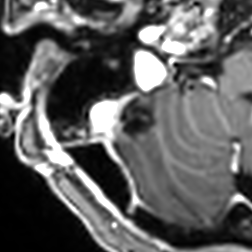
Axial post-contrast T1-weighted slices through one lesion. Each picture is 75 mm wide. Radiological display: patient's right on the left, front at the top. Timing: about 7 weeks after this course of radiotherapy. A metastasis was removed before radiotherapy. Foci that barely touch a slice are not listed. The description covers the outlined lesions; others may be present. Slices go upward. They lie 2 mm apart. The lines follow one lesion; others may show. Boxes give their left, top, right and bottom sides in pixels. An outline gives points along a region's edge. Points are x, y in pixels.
Slice 1: the lesion has no outline here.
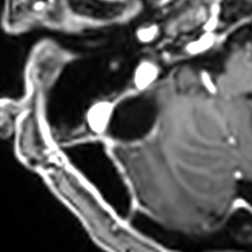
Slice 2: 14 mm long and up to 4 mm thick, faint, outline (154, 123) (160, 125) (160, 134) (153, 142) (145, 146) (117, 146) (117, 140) (129, 143) (137, 139).
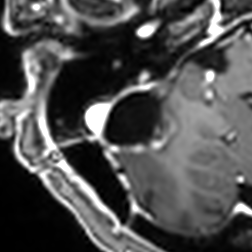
Slice 3: 16 mm long and up to 4 mm thick, faint, outline (167, 114) (170, 114) (177, 123) (176, 132) (171, 137) (169, 143) (151, 153) (134, 153) (131, 150) (131, 146) (134, 143) (154, 139) (158, 136) (163, 136) (168, 132) (169, 125) (166, 121).
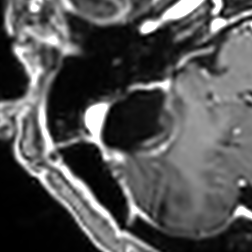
Slice 4: 22 mm from end to end in two parts, parts at outline (113, 150) (125, 153) (128, 160) (125, 163) (117, 163) (110, 155) and outline (175, 126) (180, 128) (180, 134) (176, 142) (169, 147) (165, 153) (155, 157) (145, 156) (145, 153) (158, 145).
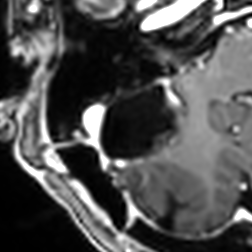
Slice 5: 8 mm from end to end in two parts, parts at box left=116, top=159, right=128, bottom=168 and box left=136, top=156, right=143, bottom=163.
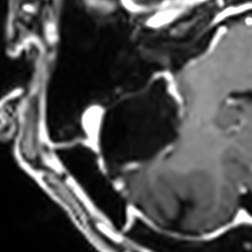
Slice 6: 4 mm, box left=124, top=163, right=138, bottom=170.
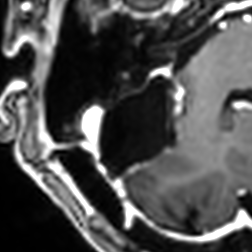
Slice 7: the lesion has no outline here.
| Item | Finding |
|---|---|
| Lesion | enhancing tissue at the operated site over the right cerebellar hemisphere |
| Size | 22 mm in the axial plane and 11 mm in height, 0.32 mL |